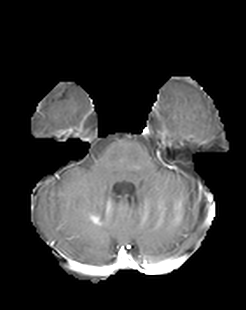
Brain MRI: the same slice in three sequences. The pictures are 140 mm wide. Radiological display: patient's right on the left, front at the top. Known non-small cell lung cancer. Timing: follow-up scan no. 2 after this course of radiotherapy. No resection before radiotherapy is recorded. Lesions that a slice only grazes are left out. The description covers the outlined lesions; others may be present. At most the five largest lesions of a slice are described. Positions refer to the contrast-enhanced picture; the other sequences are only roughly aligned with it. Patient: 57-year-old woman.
Post-contrast T1-weighted image.
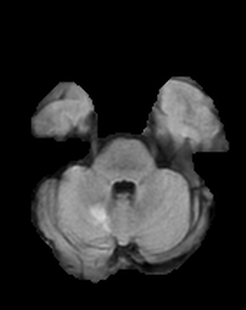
FLAIR image.
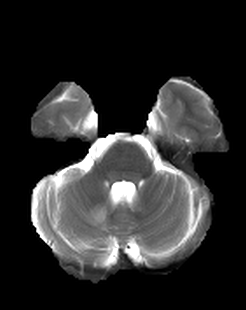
T2-weighted image.
- In the right cerebellar hemisphere there is an enhancing metastasis, 10 × 5 mm. T2/FLAIR-bright signal around it, in keeping with edema, spans 15 × 7 mm.